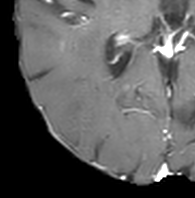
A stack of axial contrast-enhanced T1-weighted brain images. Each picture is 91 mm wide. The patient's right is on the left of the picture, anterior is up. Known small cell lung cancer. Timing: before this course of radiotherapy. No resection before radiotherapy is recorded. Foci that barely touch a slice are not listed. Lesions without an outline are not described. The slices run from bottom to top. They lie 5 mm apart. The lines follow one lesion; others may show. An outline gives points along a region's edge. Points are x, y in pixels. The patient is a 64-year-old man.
Slice 1: the lesion has no outline here.
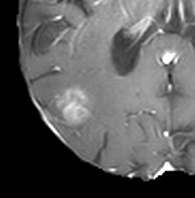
Slice 2: 20 × 18 mm, outline 73,85 80,85 92,100 91,115 76,126 67,124 55,106 55,97.
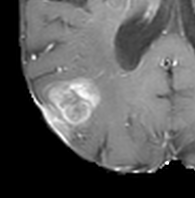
Slice 3: 32 × 28 mm, outline 78,76 94,80 102,102 89,124 77,129 68,143 49,126 40,105 46,100 47,85.
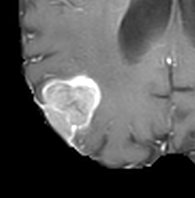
Slice 4: 35 × 29 mm, outline 83,70 100,83 102,102 89,132 71,146 46,118 41,86.
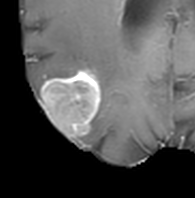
Slice 5: 34 × 30 mm, outline 80,69 89,70 98,79 102,102 92,121 92,131 75,142 46,116 40,106 40,86 47,79 71,76.
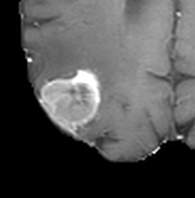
Slice 6: 32 × 30 mm, with a necrotic core, outline 79,67 99,73 103,102 98,116 72,135 43,110 39,88 45,80 73,75.
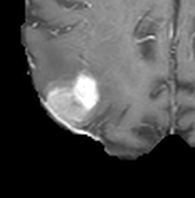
Slice 7: 29 × 26 mm, outline 79,70 91,72 100,81 100,102 94,114 78,130 71,130 49,113 45,105 46,89 53,81 71,80.
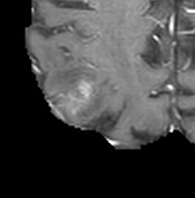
Slice 8: 22 × 17 mm, outline 81,79 87,79 94,84 94,97 91,105 86,110 68,119 57,110 49,94 51,92 67,93.
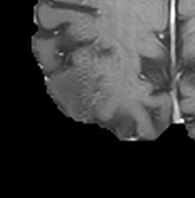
Slice 9: the lesion has no outline here.
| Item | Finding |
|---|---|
| Lesion | enhancing lesion in the right parieto-occipital region |
| Size | 35 × 29 mm axial, 36 mm high, 18 mL |